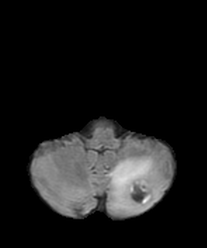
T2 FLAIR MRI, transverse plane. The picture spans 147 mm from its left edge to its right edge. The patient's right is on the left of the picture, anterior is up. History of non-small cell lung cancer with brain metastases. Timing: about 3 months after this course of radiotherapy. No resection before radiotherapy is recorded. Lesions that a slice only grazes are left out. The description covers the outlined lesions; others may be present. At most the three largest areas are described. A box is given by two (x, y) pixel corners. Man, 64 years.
A lesion of 24 × 20 mm in the left cerebellar hemisphere has surrounding bright signal, in keeping with edema, over 42 × 26 mm. Extent of the bright signal: box (110, 159)-(152, 208).